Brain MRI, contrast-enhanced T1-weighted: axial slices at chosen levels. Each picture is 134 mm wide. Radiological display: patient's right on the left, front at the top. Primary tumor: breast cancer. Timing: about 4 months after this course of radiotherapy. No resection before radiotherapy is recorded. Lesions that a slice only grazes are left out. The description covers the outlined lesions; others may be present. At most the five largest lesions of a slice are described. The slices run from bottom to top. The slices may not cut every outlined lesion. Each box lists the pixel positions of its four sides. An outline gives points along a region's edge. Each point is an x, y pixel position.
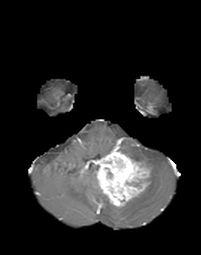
Slice 1: Enhancing lesion in the left cerebellar hemisphere, 46 × 40 mm, box left=86, top=146, right=154, bottom=206.
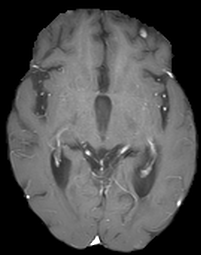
Slice 2: Enhancing nodule at the surface of the left frontal lobe, 8 × 6 mm, box left=139, top=28, right=148, bottom=39.
Findings: Two metastases are outlined on this exam, with a total volume of 27 mL. The largest by volume, 46 × 40 mm, is in the left cerebellar hemisphere. One lies above the tentorium and one below it.
Impression: Multiple brain metastases.